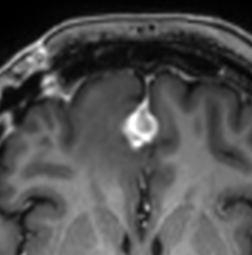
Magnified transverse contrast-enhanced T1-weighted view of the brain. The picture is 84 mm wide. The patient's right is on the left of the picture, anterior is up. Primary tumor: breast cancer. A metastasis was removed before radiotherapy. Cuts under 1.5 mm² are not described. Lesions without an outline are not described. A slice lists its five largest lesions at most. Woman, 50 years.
Findings: There is an enhancing lesion in the paramedian frontal region, measuring 18 × 15 mm. Its center does not enhance, in keeping with necrosis.
Impression: Metastatic lesion in the paramedian frontal region.